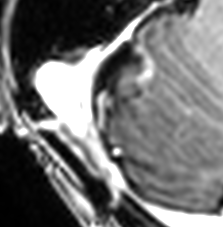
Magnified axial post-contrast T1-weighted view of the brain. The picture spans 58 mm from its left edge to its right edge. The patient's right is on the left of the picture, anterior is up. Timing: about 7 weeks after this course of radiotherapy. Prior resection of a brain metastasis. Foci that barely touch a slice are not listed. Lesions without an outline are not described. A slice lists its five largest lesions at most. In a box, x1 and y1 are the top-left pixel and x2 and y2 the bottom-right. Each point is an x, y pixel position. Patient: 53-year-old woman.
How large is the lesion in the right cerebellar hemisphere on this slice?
About 11 × 6 mm.
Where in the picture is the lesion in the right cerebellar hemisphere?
Box x1=133 y1=45 x2=157 y2=87.
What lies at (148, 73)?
Enhancing tissue at the operated site in the right cerebellar hemisphere measures 11 × 6 mm.